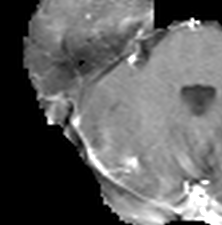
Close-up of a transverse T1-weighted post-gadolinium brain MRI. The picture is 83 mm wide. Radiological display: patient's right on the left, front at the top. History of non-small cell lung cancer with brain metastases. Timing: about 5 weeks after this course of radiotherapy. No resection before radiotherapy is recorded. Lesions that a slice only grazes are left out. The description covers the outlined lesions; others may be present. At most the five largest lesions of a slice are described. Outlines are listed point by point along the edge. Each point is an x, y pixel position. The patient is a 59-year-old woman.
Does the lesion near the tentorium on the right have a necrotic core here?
No necrotic core is outlined in it.
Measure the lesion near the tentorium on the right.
About 10 × 6 mm.
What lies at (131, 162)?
An enhancing metastasis near the tentorium on the right measures 10 × 6 mm.